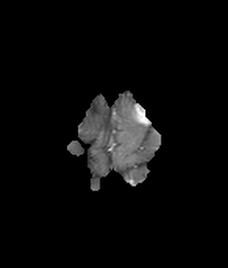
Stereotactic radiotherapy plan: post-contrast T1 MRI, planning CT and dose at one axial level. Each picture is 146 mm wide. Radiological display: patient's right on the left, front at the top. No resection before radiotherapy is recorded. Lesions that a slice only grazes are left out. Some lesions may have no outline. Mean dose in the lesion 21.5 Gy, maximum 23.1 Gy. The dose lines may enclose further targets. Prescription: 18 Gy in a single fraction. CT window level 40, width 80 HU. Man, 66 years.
A poorly enhancing lesion in the left frontal lobe measures 18 × 10 mm.
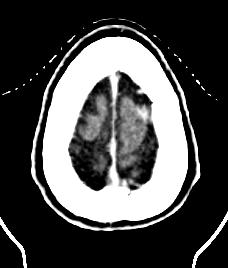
Planning CT at the same level.
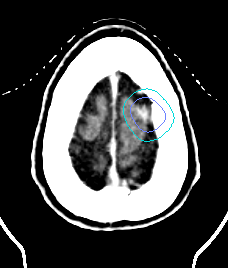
CT with isodose lines: the blue line is the prescription dose and the cyan line half of it.
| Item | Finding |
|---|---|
| Prescription line | encloses all or nearly all of the lesion on this slice |
| Covered by the prescription dose | 96% of the volume |
| Half-dose region | 33 × 32 mm |